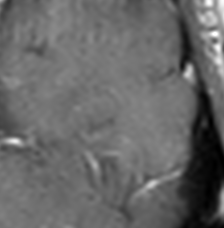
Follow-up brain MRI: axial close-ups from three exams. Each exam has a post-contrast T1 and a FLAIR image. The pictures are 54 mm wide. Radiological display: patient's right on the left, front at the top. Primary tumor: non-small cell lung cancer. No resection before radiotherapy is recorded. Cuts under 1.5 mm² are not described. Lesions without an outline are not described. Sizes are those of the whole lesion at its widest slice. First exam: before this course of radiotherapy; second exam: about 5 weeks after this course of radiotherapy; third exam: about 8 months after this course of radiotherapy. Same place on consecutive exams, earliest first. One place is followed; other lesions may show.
First exam: no lesion outlined at this place.
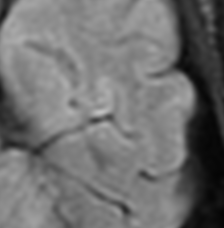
First exam, FLAIR image.
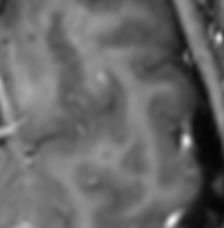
Second exam: no lesion outlined at this place.
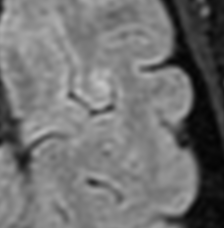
Second exam, FLAIR image.
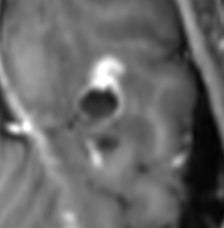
Third exam: 19 × 14 mm, 1.6 mL.
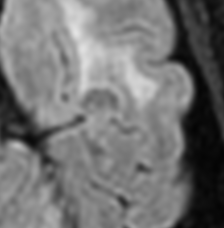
Third exam, FLAIR: edema 32 × 16 mm at this level, 4.9 mL in all.
The images follow a metastasis in the left temporal lobe. On the second exam, it has no outline yet. On the third exam, it was not there before and measures 19 mm.